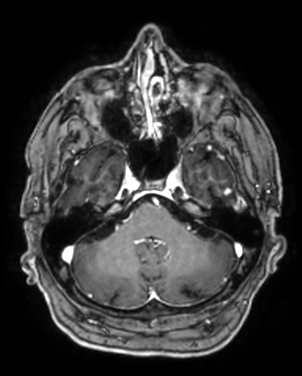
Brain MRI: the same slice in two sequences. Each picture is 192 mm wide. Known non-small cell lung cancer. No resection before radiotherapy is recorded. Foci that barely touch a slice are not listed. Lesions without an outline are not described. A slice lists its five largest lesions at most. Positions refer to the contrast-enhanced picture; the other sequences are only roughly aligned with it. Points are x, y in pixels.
Contrast-enhanced T1-weighted image.
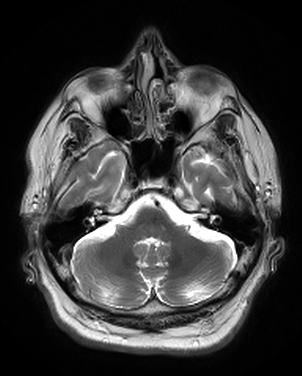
T2-weighted image.
In the left temporal lobe there is an enhancing metastasis, 8 × 6 mm. In the picture: (227, 191).